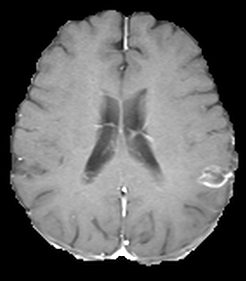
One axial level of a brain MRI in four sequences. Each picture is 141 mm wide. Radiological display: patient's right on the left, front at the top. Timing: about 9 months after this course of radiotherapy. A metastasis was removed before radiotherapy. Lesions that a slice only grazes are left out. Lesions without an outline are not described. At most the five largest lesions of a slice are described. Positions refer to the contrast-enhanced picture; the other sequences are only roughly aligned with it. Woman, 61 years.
Contrast-enhanced T1-weighted image.
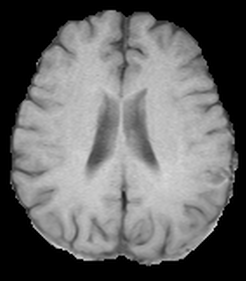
Unenhanced T1-weighted image.
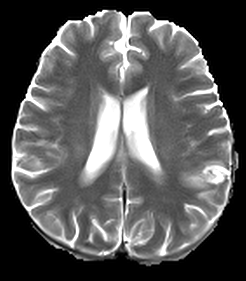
T2-weighted image.
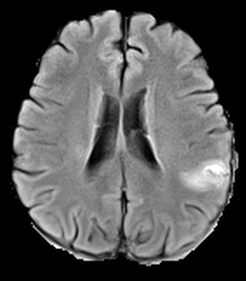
T2 FLAIR image.
Enhancing tissue at the operated site, 21 × 17 mm, lies in the left temporoparietal region. Edema of 27 × 14 mm is outlined next to it on this slice.